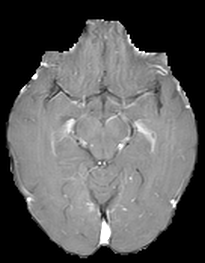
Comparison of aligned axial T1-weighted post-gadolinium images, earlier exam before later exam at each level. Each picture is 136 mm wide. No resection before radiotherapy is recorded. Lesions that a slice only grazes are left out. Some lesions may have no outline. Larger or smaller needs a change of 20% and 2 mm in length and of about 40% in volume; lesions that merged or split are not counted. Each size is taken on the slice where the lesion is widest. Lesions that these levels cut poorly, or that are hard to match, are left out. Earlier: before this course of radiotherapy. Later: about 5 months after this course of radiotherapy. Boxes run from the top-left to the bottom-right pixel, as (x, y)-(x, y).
Level 1, earlier: no lesion outlined.
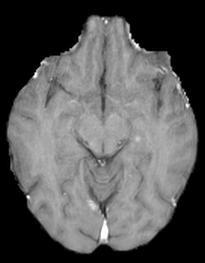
Level 1, later: the lesion in the left cerebral hemisphere has newly appeared (6 mm), box (134, 135)-(140, 143).
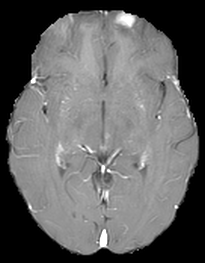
Level 2, earlier: lesion near the midline, 5 mm, faint, box (104, 133)-(110, 139).
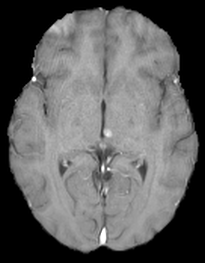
Level 2, later: the lesion near the midline is larger: 8 mm, previously 5 mm (volume 0.10 to 0.22 mL), box (104, 128)-(113, 139).
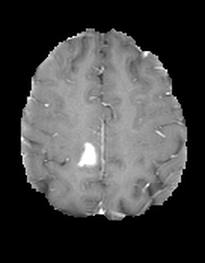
Level 3, earlier: lesion in the right frontoparietal region, 19 mm, box (75, 141)-(100, 169).
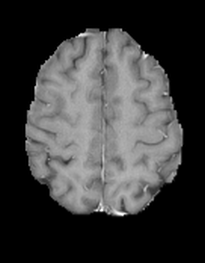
Level 3, later: the lesion in the right frontoparietal region is no longer outlined (previously 19 mm).
{"changes": "one larger, one new, one no longer outlined"}